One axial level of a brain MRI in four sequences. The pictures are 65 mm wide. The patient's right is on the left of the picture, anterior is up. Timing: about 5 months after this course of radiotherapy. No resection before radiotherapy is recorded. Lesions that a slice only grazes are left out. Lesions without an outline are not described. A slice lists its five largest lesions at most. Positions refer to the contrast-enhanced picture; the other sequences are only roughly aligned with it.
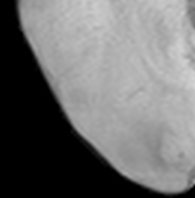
Unenhanced T1-weighted image.
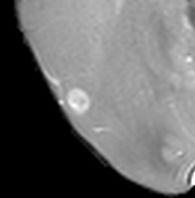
T1-weighted post-gadolinium image.
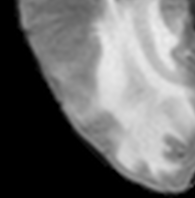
FLAIR image.
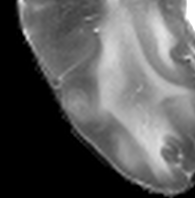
T2-weighted image.
A metastasis in the right temporo-occipital region measures 12 × 9 mm. Bright T2/FLAIR signal (edema or treatment change) of 60 × 34 mm surrounds it.